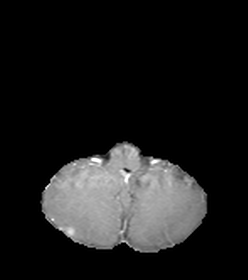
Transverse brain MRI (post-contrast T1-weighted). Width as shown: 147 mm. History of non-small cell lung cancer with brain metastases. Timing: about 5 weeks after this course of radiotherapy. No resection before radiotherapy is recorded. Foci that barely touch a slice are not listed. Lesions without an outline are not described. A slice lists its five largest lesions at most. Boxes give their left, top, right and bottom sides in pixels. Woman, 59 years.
{"lesion 1": "enhancing metastasis in the right cerebellar hemisphere, 6 × 5 mm; box left=67, top=227, right=76, bottom=236"}